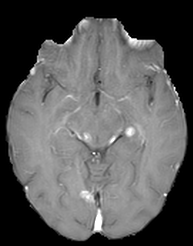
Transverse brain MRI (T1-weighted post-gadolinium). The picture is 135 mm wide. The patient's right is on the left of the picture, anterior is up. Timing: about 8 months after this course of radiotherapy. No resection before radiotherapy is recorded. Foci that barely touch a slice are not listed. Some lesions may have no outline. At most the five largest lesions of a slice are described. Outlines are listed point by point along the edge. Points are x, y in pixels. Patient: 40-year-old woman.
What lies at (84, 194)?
There is an enhancing lesion near the tentorium on the right, measuring 12 × 7 mm.
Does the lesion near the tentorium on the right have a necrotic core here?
No necrotic core is outlined in it.